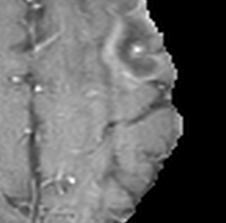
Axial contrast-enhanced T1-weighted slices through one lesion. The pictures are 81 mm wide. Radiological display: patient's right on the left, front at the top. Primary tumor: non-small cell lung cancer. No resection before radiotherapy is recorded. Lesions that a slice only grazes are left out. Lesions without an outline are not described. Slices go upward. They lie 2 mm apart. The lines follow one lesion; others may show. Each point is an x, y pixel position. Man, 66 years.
Slice 1: the lesion has no outline here.
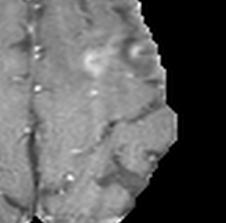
Slice 2: 12 × 10 mm, (97, 59).
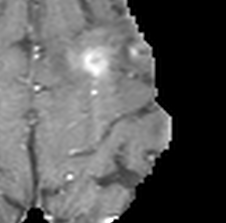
Slice 3: 14 × 13 mm, (96, 60).
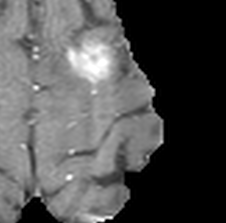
Slice 4: 21 × 17 mm, (96, 61).
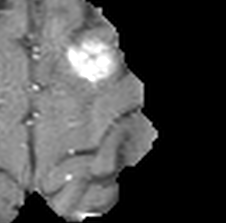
Slice 5: 18 × 16 mm, (93, 59).
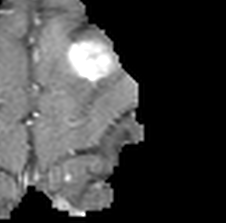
Slice 6: 19 × 16 mm, (92, 58).
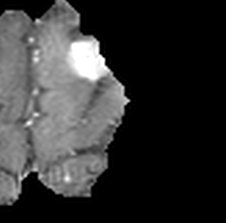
Slice 7: 20 × 16 mm, (83, 57).
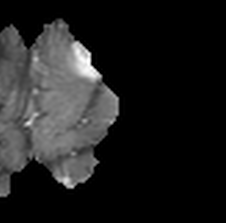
Slice 8: 18 × 9 mm, faint, (79, 59).
- There is an enhancing mass in the left frontal lobe.
- It measures 21 × 17 mm in the axial plane and 13 mm in total height, with a volume of 2.3 mL.